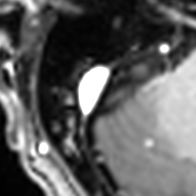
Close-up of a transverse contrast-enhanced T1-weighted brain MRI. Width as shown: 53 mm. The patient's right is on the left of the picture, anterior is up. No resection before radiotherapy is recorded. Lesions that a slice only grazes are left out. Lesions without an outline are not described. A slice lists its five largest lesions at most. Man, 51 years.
There is an enhancing lesion in the right cerebellar hemisphere, measuring 4 mm.